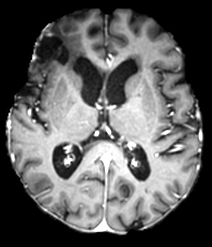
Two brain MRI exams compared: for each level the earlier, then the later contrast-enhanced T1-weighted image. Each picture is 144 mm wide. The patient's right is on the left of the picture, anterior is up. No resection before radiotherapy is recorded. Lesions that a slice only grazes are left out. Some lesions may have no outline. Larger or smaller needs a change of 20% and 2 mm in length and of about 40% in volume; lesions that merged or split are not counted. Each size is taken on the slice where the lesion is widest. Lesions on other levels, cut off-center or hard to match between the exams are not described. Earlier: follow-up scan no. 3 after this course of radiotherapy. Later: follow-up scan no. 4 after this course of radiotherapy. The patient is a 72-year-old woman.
Level 1, earlier: lesion in the left parieto-occipital region, 13 mm, faint.
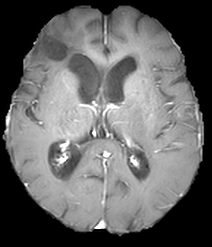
Level 1, later: the lesion in the left parieto-occipital region measures 16 mm against 13 mm before (volume 0.54 to 0.71 mL).
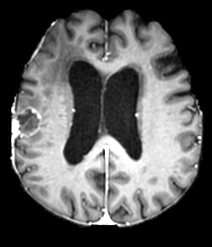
Level 2, earlier: lesion in the right frontoparietal region, 22 mm.
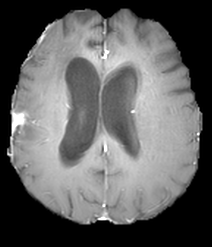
Level 2, later: the lesion in the right frontoparietal region decreased from 22 to 12 mm.
Outlined metastases on the whole exam: two earlier, two now. Their total volume went from 4.3 to 1.5 mL. Among the lesions described: one smaller.